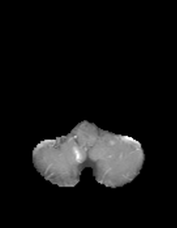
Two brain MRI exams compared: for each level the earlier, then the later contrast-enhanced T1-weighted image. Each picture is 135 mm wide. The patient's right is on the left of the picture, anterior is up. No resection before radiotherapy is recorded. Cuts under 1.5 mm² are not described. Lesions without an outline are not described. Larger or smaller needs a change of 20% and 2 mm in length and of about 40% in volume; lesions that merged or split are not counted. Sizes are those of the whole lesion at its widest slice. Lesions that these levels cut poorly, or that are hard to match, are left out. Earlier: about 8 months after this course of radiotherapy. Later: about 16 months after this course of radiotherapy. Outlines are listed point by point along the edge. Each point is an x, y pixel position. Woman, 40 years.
Level 1, earlier: lesion in the right medial cerebellum, 14 mm, outline 72,146 75,146 82,154 82,159 80,162 77,162 73,157.
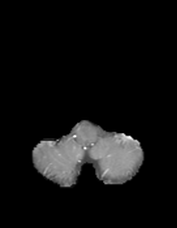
Level 1, later: the lesion in the right medial cerebellum has no outline now; it measured 14 mm.
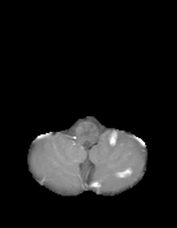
Level 2, earlier: lesion in the left cerebellar hemisphere, 15 mm, outline 129,167 133,170 131,176 127,178 117,178 115,176 115,172 122,171; lesion in the left cerebellar hemisphere, 12 mm, outline 112,131 117,133 118,139 116,144 109,146 108,136.
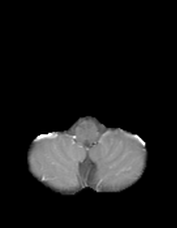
Level 2, later: the lesion in the left cerebellar hemisphere is no longer outlined (previously 15 mm); the lesion in the left cerebellar hemisphere is not outlined any more (12 mm before).
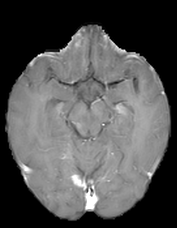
Level 3, earlier: lesion near the tentorium on the right, 16 mm, outline 73,173 84,177 87,182 87,188 86,189 79,189 76,186 72,179 72,174.
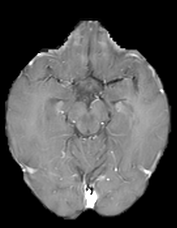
Level 3, later: the lesion near the tentorium on the right is not outlined any more (16 mm before).
Findings: Among the lesions described: four no longer outlined.